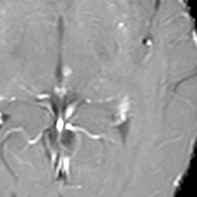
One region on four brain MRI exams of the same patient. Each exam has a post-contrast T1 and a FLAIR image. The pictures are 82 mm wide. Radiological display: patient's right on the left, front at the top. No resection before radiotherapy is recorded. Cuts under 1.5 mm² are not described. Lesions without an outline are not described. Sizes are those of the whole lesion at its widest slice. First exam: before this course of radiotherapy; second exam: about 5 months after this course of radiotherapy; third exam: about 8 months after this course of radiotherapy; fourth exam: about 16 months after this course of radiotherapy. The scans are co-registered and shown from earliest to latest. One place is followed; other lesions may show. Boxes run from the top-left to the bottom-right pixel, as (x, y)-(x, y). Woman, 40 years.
First exam: 5 × 4 mm, 0.10 mL, box (61, 66)-(71, 76).
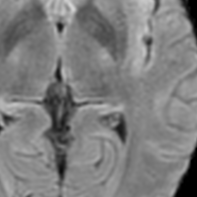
First exam, FLAIR: no edema outlined at this level.
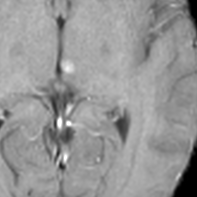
Second exam: 8 × 6 mm, 0.22 mL, box (61, 59)-(76, 74).
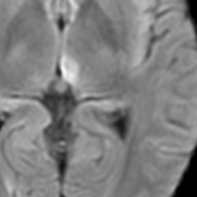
Second exam, FLAIR: edema 9 × 7 mm at this level, 0.41 mL in all.
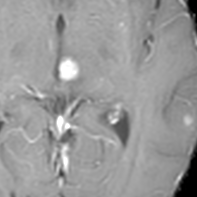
Third exam: 10 × 9 mm, 0.58 mL, box (57, 57)-(78, 78).
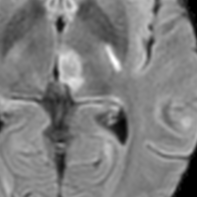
Third exam, FLAIR: edema 17 × 12 mm at this level, 0.92 mL in all.
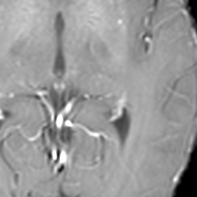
Fourth exam: no lesion outlined at this place.
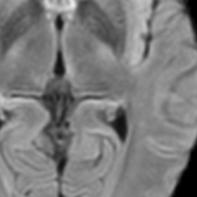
Fourth exam, FLAIR image.
A lesion near the midline is followed. On the second exam, it has grown from 5 to 8 mm (volume 0.10 to 0.22 mL). On the third exam, it has grown from 8 to 10 mm (volume 0.22 to 0.58 mL). On the fourth exam, it is not outlined any more (10 mm before).